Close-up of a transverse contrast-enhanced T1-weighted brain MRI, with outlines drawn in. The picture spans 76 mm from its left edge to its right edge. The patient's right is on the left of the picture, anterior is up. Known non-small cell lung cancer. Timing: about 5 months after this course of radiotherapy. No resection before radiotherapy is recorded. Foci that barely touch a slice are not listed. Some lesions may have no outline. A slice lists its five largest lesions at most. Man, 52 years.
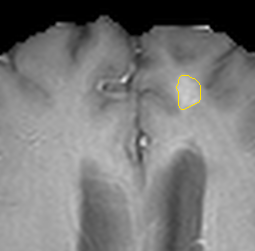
Yellow: tumor.
In the left frontal lobe there is an enhancing metastasis, 10 × 7 mm.